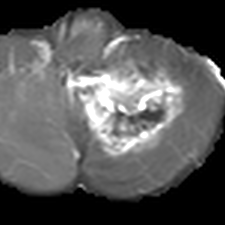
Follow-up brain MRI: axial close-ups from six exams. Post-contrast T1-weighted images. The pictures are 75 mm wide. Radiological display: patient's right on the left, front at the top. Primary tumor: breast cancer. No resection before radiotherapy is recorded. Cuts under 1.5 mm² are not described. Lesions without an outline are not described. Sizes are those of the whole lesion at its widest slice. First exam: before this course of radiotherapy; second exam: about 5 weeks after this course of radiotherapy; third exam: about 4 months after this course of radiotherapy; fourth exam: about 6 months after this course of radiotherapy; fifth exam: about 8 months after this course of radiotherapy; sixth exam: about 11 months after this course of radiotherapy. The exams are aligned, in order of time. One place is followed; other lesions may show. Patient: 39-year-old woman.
First exam: 42 × 30 mm, 22 mL.
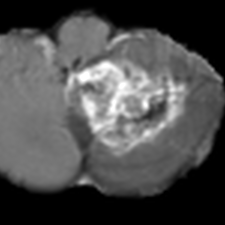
Second exam: 43 × 31 mm, 20 mL in two parts.
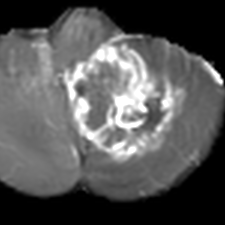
Third exam: 46 × 40 mm, 26 mL.
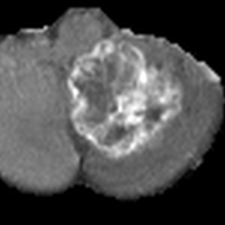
Fourth exam: 42 × 38 mm, 25 mL.
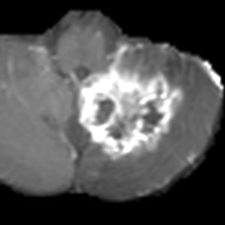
Fifth exam: 39 × 32 mm, 18 mL.
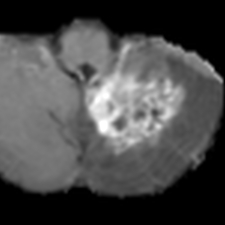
Sixth exam: 36 × 32 mm, 14 mL.
Findings: Target: a lesion in the left cerebellar hemisphere. On the second exam, it has a volume of 20 mL, previously 22 mL. On the third exam, it has a volume of 26 mL, previously 20 mL. On the fourth exam, it measures 42 mm, previously 46 mm (volume 26 to 25 mL). On the fifth exam, it measures 39 mm against 42 mm before (volume 25 to 18 mL). On the sixth exam, it measures 36 mm, previously 39 mm (volume 18 to 14 mL).